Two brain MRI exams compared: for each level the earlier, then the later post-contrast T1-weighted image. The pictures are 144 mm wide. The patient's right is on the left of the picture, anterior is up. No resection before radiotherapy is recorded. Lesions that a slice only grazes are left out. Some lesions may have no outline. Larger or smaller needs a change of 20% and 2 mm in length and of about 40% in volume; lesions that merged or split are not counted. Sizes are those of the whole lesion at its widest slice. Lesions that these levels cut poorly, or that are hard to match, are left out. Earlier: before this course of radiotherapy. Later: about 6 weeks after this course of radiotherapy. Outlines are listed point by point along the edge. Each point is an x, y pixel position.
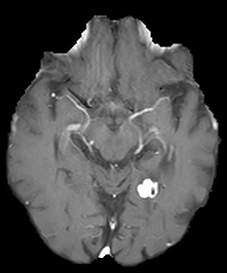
Level 1, earlier: lesion near the tentorium on the left, 16 mm, outline 143,179 154,179 159,182 160,190 155,198 140,198 138,196 136,187.
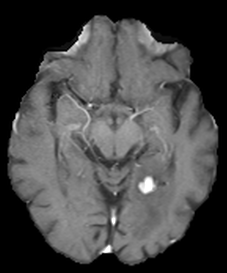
Level 1, later: the lesion near the tentorium on the left measures 15 mm, previously 16 mm (volume 1.7 to 1.8 mL), outline 146,176 152,176 154,178 157,182 157,188 152,193 142,195 138,190 138,183.
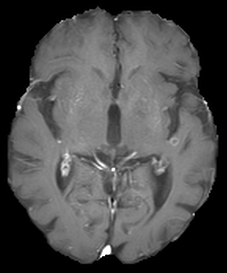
Level 2, earlier: lesion in the left temporo-insular region, 7 mm, faint, outline 172,137 178,138 181,142 176,148 168,144.
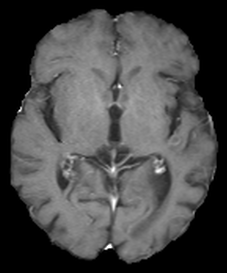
Level 2, later: the lesion in the left temporo-insular region measures 9 mm, previously 7 mm (volume 0.29 to 0.29 mL), outline 174,136 179,137 179,142 170,143 170,139.
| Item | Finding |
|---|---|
| Outlined metastases | 2 earlier, 2 later |
| Their volume | 2.0 to 2.1 mL |